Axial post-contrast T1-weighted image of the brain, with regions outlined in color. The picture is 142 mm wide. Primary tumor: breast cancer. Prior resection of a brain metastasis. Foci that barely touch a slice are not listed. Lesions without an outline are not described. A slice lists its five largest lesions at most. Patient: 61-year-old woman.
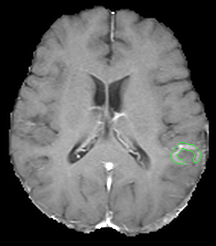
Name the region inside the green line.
In the left temporoparietal region there is enhancing tissue at the operated site, 19 × 14 mm.